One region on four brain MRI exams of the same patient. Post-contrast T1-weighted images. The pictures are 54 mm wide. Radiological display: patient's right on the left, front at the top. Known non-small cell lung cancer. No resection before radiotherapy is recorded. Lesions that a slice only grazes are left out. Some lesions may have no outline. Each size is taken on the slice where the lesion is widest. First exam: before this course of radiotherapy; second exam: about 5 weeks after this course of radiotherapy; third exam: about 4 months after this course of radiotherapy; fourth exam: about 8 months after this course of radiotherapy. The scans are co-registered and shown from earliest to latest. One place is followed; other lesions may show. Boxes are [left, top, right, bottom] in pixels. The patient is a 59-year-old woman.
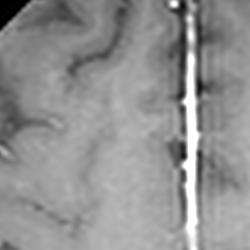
First exam: no lesion outlined at this place.
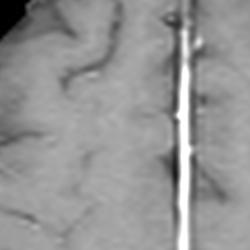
Second exam: no lesion outlined at this place.
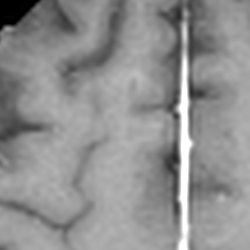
Third exam: no lesion outlined at this place.
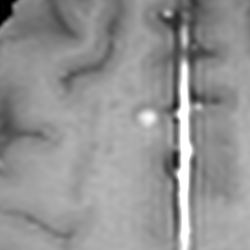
Fourth exam: 5 × 4 mm, 0.09 mL, box [137, 109, 160, 128].
- Target: a lesion in the right frontal lobe.
- On the second exam, it has no outline yet.
- On the third exam, it has no outline yet.
- On the fourth exam, it has newly appeared (5 mm).